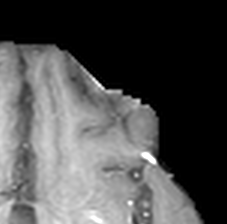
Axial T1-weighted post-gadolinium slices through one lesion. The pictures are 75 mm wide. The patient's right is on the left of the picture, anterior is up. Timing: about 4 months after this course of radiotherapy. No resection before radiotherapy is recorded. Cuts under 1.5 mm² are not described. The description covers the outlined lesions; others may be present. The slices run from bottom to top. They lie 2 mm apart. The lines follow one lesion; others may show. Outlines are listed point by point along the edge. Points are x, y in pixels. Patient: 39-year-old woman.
Slice 1: the lesion has no outline here.
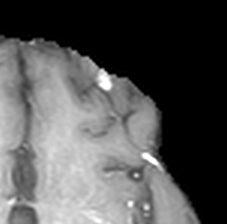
Slice 2: 5 × 4 mm, outline 104,75 111,82 111,87 108,90 102,89 98,84 99,78.
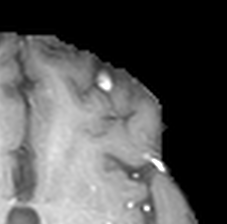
Slice 3: 8 × 6 mm, outline 101,69 115,79 110,94 94,83.
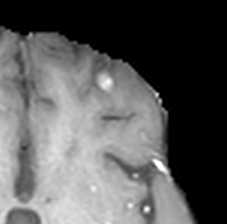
Slice 4: 6 × 5 mm, outline 104,74 111,74 114,77 114,84 108,90 102,89 98,84 99,78.
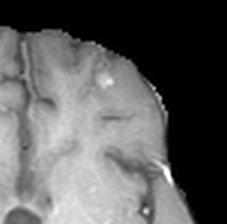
Slice 5: 5 × 5 mm, outline 104,74 109,74 114,79 113,86 104,88 99,83 99,78.
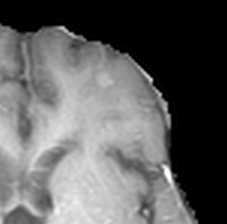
Slice 6: 7 × 6 mm, faint, outline 100,68 106,68 112,73 113,86 104,87 96,80 95,74.
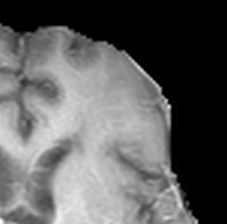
Slice 7: the lesion has no outline here.
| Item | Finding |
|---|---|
| Lesion | metastasis at the surface of the left frontal lobe |
| Size | 8 × 6 mm axial, 11 mm high, 0.22 mL |